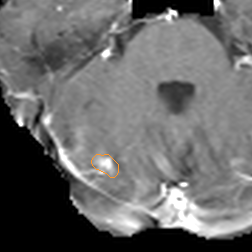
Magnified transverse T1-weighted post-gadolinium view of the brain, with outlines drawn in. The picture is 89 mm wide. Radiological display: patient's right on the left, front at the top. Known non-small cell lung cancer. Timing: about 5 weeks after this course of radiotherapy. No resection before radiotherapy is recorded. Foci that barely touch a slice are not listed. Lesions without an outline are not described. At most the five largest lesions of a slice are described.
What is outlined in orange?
An enhancing nodule, 10 × 7 mm, lies near the tentorium on the right.